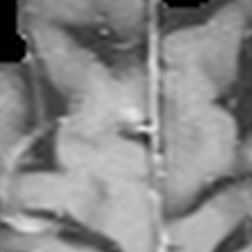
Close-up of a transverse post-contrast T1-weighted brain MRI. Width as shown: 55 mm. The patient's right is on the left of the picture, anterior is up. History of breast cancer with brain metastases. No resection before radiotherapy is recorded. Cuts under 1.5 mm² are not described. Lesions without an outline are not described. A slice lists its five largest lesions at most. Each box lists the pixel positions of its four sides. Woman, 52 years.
Findings: A faint lesion, 6 × 5 mm, lies in the paramedian frontal region. In the picture: box left=121, top=100, right=145, bottom=122.
Impression: Poorly enhancing lesion in the paramedian frontal region.